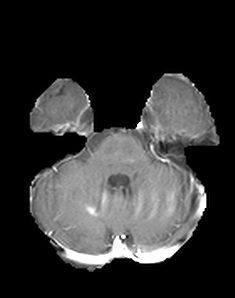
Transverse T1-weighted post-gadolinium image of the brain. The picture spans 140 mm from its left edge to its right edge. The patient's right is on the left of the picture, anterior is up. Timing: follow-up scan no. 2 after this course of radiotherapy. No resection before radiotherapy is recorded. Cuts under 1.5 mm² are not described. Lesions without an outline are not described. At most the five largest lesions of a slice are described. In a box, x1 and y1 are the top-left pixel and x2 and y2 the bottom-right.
{"lesion 1": "metastatic lesion in the right cerebellar hemisphere, 10 × 5 mm; box x1=85 y1=205 x2=99 y2=216"}